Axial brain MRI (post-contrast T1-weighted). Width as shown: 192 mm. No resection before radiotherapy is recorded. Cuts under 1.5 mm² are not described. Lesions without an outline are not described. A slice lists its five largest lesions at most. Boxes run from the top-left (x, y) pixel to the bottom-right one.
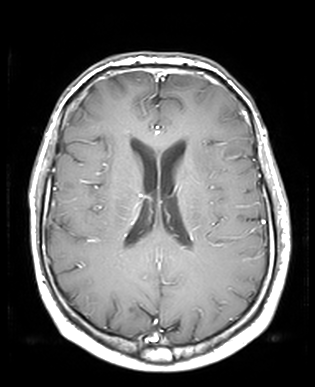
A poorly enhancing lesion, 10 × 3 mm, lies in the left frontal lobe. Location in the picture: box (226, 153) to (241, 160).